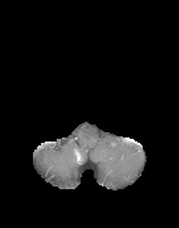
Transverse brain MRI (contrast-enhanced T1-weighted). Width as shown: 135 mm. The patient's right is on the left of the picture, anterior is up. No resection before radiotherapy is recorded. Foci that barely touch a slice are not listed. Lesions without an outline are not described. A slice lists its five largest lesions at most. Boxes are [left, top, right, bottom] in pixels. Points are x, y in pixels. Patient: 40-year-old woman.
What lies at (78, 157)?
In the right medial cerebellum there is a metastasis, 14 × 7 mm.
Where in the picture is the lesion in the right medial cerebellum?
Box [73, 148, 83, 164].
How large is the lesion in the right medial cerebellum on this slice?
About 14 × 7 mm.